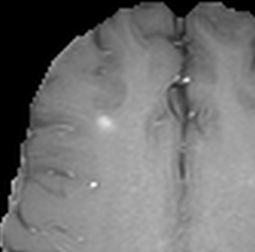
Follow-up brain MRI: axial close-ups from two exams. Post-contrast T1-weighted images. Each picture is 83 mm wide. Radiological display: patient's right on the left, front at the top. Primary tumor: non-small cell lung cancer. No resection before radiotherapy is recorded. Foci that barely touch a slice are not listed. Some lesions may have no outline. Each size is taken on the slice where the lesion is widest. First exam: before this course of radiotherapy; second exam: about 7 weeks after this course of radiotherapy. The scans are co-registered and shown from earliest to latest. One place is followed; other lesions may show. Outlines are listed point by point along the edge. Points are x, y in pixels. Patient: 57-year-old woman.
First exam: 9 × 7 mm, 0.37 mL, faint, outline 99,115 110,115 115,119 116,128 111,134 98,134 94,130 94,120.
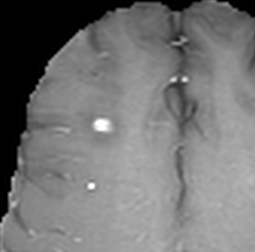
Second exam: 9 × 7 mm, 0.33 mL, outline 100,115 112,122 113,128 108,134 98,134 91,127 92,121.
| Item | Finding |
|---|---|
| Lesion | metastasis in the right frontal lobe |
| Second exam | is about the same size (9 and 9 mm) |